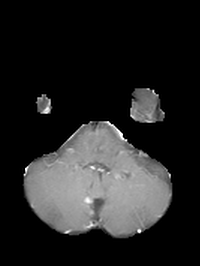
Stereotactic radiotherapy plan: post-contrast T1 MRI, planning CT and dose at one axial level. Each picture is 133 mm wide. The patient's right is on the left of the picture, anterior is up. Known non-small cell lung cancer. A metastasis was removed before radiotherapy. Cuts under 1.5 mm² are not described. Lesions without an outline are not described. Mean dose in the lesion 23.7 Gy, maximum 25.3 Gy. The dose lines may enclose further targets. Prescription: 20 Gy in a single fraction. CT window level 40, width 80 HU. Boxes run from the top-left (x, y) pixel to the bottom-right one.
In the right medial cerebellum there is an enhancing lesion, 6 × 5 mm. In the picture: box (84, 196) to (92, 204).
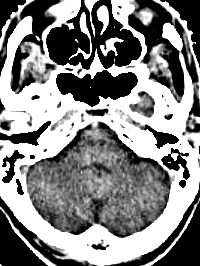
Planning CT at the same level.
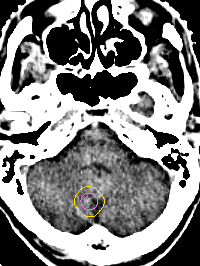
CT with isodose lines: the magenta line is the prescription dose and the yellow line half of it.
- On this slice all or nearly all of the lesion lies inside the prescription line.
- The prescription dose covers 93% of the lesion's volume.
- The half-dose line encloses 20 × 19 mm on this slice.